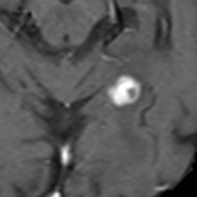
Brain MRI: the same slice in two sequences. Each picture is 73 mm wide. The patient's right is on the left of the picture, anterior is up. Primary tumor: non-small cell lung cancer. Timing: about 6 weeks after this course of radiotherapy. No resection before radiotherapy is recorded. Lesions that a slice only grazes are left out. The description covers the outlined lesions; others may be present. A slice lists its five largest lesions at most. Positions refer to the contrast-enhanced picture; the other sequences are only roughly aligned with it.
Post-contrast T1-weighted image.
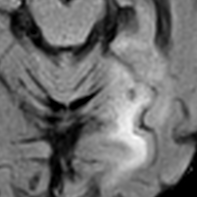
FLAIR image.
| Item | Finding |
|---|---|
| Lesion 1 | metastatic lesion near the tentorium on the left, 14 × 14 mm, small non-enhancing parts, edema 26 × 17 mm |